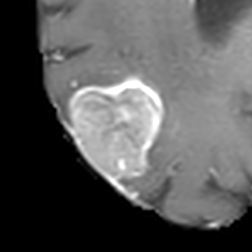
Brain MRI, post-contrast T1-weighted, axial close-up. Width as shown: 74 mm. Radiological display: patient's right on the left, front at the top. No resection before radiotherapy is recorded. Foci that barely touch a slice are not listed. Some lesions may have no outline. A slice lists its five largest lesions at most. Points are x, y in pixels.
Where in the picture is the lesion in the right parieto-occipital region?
(115, 126).
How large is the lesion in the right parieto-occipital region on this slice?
About 35 × 30 mm.